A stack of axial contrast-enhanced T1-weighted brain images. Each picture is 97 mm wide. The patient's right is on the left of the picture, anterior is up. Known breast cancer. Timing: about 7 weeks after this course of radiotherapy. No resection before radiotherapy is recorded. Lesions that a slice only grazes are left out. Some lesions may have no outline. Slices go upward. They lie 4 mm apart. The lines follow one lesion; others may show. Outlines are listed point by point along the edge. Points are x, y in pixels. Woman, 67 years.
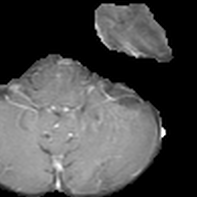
Slice 1: the lesion has no outline here.
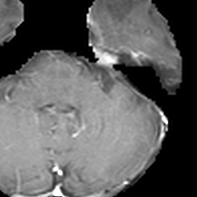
Slice 2: 11 × 7 mm, faint, outline 68,149 75,150 77,158 74,162 61,164 55,155.
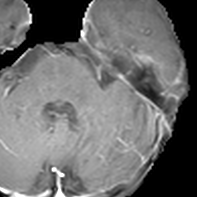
Slice 3: 30 × 16 mm, faint, outline 86,129 96,129 99,137 89,147 87,157 80,164 57,166 42,155 40,142 47,141 61,145 71,141 74,136.
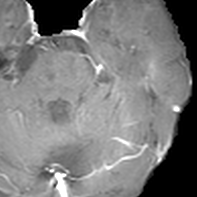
Slice 4: 41 × 22 mm, faint, outline 95,121 114,123 117,131 105,151 82,170 51,166 38,155 39,141.
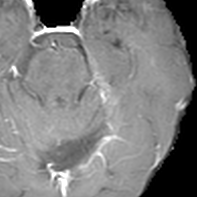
Slice 5: 37 × 19 mm, faint, outline 98,119 107,128 105,139 80,164 57,168 38,157 36,148 43,137.
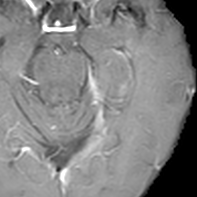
Slice 6: 22 × 11 mm, faint, outline 77,127 86,127 89,134 75,147 60,152 48,145 46,136 49,133 53,131 67,131.
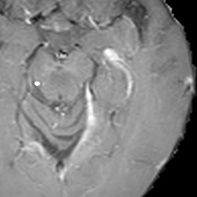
Slice 7: 7 × 4 mm, faint, outline 58,141 67,141 69,146 67,148 58,148 56,146 56,142.
The images show a metastatic lesion in the medial cerebellum, mostly on the left. It measures 41 × 22 mm in the axial plane and 21 mm in total height, with a volume of 6.9 mL.